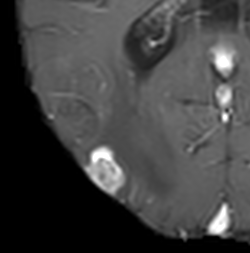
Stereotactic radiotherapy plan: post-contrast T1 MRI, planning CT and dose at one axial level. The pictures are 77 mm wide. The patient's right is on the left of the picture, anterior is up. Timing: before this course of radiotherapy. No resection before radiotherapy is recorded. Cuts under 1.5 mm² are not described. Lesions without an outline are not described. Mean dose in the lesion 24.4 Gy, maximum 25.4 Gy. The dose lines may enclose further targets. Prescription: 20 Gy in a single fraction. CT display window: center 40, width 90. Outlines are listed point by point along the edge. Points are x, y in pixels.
A metastasis, 17 × 14 mm, lies in the right parieto-occipital region. Position: outline (106, 140) (118, 151) (129, 178) (116, 196) (96, 186) (83, 169) (91, 150).
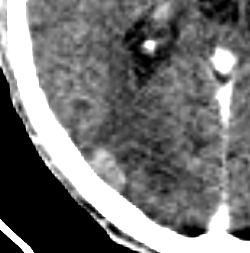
Planning CT at the same level.
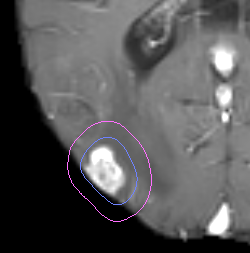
MRI with isodose lines: the blue line is the prescription dose and the magenta line half of it.
- The prescription line encloses all or nearly all of the lesion on this slice.
- The prescription dose covers 100% of the lesion's volume.
- The half-dose line encloses 31 × 25 mm on this slice.